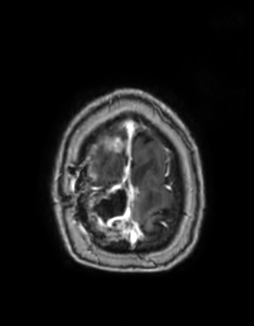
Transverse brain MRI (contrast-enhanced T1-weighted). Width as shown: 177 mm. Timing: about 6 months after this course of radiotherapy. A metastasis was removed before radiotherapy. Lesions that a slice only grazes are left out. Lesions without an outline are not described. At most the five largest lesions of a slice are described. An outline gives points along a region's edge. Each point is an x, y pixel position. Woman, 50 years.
Findings: There is enhancing tissue at the site of surgery in the right frontoparietal region, measuring 44 × 29 mm. Its center does not enhance. In the picture: outline 125,169 129,171 131,183 138,187 140,193 133,202 132,221 124,231 114,227 105,228 97,223 97,219 93,215 93,205 107,189 121,181.
Impression: Enhancing tissue at the operated site in the right frontoparietal region.